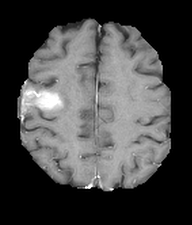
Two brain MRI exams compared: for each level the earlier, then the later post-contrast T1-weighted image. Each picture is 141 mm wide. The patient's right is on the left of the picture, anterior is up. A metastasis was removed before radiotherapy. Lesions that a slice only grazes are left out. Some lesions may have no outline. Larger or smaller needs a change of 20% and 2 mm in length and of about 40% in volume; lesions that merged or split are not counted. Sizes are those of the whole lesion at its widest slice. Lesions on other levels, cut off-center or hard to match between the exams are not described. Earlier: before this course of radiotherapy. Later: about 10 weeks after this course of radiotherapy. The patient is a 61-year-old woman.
Level 1, earlier: enhancing tissue at the operated site in the right frontoparietal region, 36 mm.
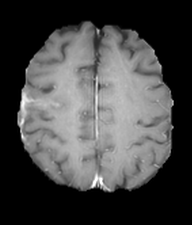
Level 1, later: the enhancing tissue at the site of surgery in the right frontoparietal region is smaller: 24 mm, previously 36 mm (volume 11 to 3.5 mL).
{"outlined metastases apart from tissue at the site of surgery": "0 earlier, 0 later", "their volume": "0 to 0 mL", "changes": "one smaller"}